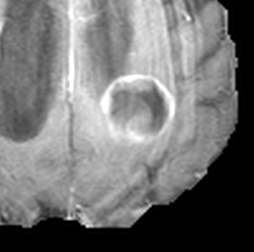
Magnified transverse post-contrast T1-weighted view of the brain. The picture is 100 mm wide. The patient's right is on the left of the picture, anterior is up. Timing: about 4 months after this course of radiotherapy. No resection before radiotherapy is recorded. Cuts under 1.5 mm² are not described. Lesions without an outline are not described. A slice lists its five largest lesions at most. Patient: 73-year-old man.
{"lesion 1": "centrally necrotic metastasis in the left frontoparietal region, 30 × 29 mm, partly non-enhancing"}